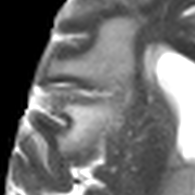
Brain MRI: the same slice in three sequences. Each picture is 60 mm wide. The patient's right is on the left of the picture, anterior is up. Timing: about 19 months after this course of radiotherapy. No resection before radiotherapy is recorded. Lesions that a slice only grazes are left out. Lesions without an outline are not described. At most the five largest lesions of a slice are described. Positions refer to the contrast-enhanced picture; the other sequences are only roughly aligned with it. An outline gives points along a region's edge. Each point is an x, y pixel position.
T2-weighted image.
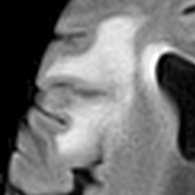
FLAIR image.
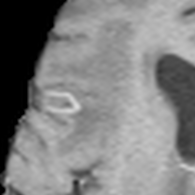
T1-weighted post-gadolinium image.
A faint lesion, 13 × 10 mm, lies in the right frontal lobe. Bright T2/FLAIR signal (edema or treatment change) of 18 × 10 mm is outlined beside it. In the picture: outline 44,88 73,89 81,108 68,117 45,113 40,108.